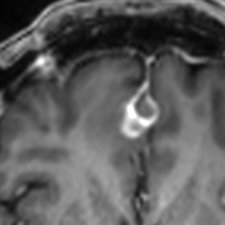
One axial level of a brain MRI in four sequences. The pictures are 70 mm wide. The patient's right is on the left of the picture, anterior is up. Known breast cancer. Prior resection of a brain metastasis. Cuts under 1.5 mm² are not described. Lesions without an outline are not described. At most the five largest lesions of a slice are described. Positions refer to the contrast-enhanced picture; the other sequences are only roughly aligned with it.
Contrast-enhanced T1-weighted image.
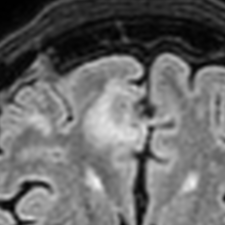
T2 FLAIR image.
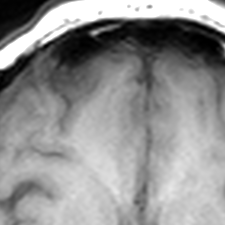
Pre-contrast T1-weighted image.
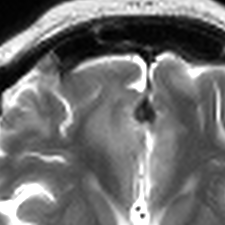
T2-weighted image.
Findings: In the paramedian frontal region there is an enhancing lesion, 20 × 13 mm. Its center does not enhance, in keeping with necrosis. Surrounding edema measures 23 × 18 mm on this slice.
Impression: Metastasis in the paramedian frontal region.